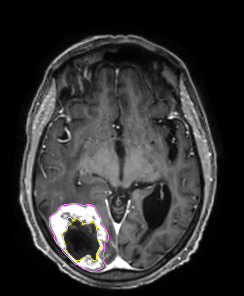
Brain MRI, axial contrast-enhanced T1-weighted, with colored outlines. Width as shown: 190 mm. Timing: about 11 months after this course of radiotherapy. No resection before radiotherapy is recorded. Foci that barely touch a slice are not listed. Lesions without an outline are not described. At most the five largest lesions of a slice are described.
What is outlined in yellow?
The necrotic core, 39 × 30 mm.
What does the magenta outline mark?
A metastasis, 58 × 40 mm, lies in the right cerebral hemisphere. It is ring-enhancing with central necrosis.